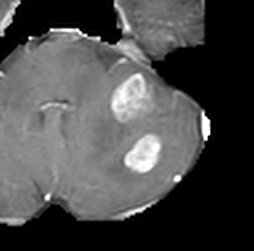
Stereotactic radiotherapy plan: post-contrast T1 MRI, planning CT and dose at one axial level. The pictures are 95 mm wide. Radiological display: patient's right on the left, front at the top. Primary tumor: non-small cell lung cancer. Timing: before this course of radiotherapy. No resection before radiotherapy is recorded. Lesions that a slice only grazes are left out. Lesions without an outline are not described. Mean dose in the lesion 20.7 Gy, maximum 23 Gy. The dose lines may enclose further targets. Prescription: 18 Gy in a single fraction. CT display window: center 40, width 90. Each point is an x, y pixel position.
There is a metastasis in the left cerebellar hemisphere, measuring 19 × 14 mm. Position: (142, 155).
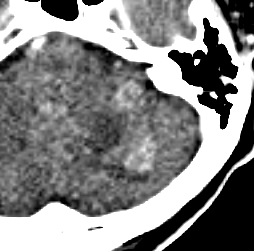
Planning CT at the same level.
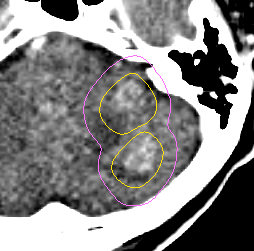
CT with isodose lines: the yellow line is the prescription dose and the magenta line half of it.
On this slice all or nearly all of the lesion lies inside the prescription line. The prescription dose covers 92% of the lesion's volume. The prescription dose also covers another lesion in the left cerebellar hemisphere.